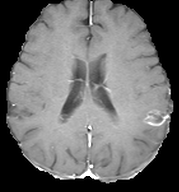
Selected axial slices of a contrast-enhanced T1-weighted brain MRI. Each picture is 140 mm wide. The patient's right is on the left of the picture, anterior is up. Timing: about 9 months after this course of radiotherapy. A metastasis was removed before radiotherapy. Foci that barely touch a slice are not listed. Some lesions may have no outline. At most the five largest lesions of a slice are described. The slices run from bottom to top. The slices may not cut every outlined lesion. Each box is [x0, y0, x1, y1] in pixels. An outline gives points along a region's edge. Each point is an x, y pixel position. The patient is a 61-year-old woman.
Slice 1: Enhancing tissue at the site of surgery in the left temporoparietal region, 22 × 17 mm, box [141, 108, 168, 129].
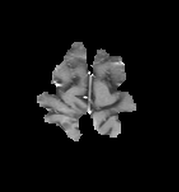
Slice 2: Faint lesion at the surface of the right frontoparietal region, 7 × 4 mm, box [61, 117, 70, 122].
A single metastasis is outlined at the surface of the right frontoparietal region: 7 × 4 mm, 0.04 mL. Outlined tissue at the operated site in the left temporoparietal region measures 21 × 17 mm.